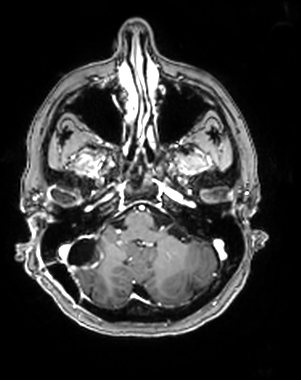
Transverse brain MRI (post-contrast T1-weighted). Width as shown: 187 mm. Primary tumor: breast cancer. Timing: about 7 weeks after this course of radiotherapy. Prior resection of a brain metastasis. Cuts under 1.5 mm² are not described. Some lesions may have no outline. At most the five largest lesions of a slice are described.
Enhancing tissue at the site of surgery, 21 mm long and up to 3 mm thick, lies over the right cerebellar hemisphere.